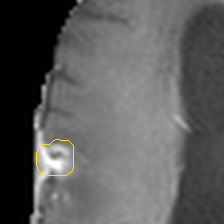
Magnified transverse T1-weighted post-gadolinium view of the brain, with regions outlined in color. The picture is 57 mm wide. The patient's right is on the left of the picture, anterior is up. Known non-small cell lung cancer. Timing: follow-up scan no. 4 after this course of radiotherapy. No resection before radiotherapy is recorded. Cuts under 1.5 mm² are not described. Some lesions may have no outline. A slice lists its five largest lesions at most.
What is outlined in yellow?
A metastasis, 11 × 10 mm, lies in the right frontoparietal region.